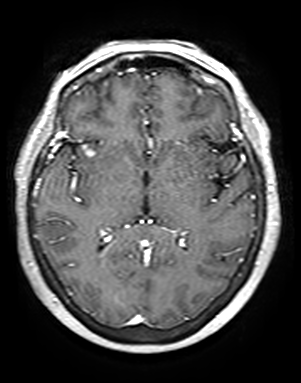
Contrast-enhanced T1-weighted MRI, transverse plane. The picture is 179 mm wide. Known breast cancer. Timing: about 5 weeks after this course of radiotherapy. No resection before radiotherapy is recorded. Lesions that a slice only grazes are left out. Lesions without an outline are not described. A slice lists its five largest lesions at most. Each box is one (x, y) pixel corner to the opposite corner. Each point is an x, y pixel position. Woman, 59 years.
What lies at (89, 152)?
A metastasis, 11 × 7 mm, lies in the right fronto-insular region.
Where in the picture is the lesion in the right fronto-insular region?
Box (81, 144) to (98, 158).
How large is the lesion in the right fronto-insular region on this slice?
About 11 × 7 mm.